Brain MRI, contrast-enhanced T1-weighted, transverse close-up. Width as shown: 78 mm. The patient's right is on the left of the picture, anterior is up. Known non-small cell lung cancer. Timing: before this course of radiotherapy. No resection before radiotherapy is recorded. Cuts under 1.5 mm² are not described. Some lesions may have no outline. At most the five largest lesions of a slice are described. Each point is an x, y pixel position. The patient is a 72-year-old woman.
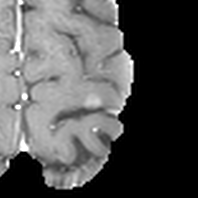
- A poorly enhancing lesion in the left frontoparietal region measures 8 × 6 mm. Location in the picture: (91, 100).